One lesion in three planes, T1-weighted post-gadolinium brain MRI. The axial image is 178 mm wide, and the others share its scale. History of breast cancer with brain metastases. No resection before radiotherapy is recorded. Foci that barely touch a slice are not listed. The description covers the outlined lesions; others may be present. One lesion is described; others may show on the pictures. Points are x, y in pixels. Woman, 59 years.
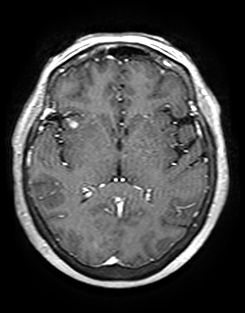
Axial: 12 × 8 mm, (73, 124).
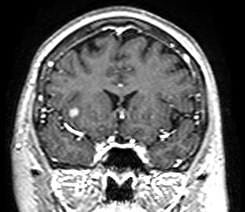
Coronal: 11 × 8 mm, (75, 111).
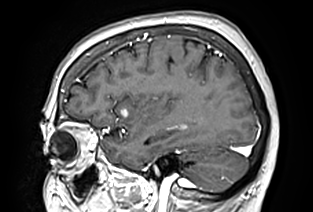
Sagittal: 9 × 8 mm, (123, 112).
There is a metastasis in the right fronto-insular region. It measures 12 × 8 mm in the axial plane and 7 mm in total height, with a volume of 0.32 mL.